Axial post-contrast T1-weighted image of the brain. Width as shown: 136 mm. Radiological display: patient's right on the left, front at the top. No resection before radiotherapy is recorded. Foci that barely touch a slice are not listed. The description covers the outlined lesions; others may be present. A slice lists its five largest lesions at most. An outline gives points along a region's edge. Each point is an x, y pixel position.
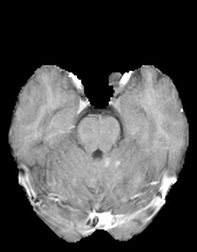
Findings: Two lesions are outlined on this slice. There is a faint lesion in the left posterior fossa, measuring 6 × 4 mm. Location in the picture: outline 105,158 110,159 110,163 108,166 104,165. A faint lesion in the left cerebellar hemisphere measures 6 × 4 mm. Position: outline 115,161 120,161 118,168 114,167.
Impression: Multiple brain metastases.